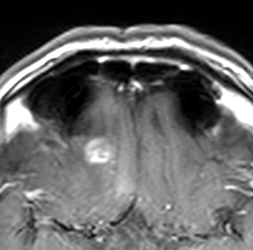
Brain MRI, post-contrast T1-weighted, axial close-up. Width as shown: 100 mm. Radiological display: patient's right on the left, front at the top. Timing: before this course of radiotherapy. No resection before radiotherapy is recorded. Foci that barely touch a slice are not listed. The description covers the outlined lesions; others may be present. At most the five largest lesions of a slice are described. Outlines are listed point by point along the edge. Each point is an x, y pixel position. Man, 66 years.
There is an enhancing metastasis in the right frontal lobe, measuring 14 × 11 mm. Position: outline (88, 138) (110, 141) (116, 149) (113, 160) (108, 163) (88, 163) (80, 155) (80, 144).